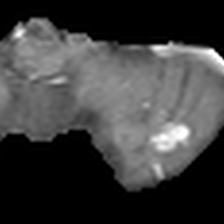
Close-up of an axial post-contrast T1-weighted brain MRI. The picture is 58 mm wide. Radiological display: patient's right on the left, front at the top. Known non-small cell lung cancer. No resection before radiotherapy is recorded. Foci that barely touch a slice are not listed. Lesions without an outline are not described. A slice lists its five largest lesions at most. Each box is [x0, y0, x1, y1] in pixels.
A metastatic lesion in the left cerebellar hemisphere measures 12 × 8 mm. Position: box [149, 118, 194, 153].